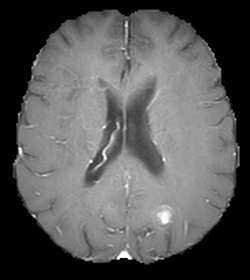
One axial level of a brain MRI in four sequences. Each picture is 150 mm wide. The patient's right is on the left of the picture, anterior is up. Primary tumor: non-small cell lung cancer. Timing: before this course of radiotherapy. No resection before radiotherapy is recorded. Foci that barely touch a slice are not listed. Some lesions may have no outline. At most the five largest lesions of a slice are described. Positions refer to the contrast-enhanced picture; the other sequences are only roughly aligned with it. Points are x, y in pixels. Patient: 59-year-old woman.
T1-weighted post-gadolinium image.
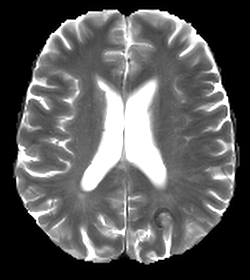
T2-weighted image.
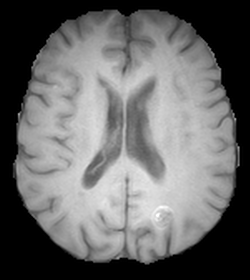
Pre-contrast T1-weighted image.
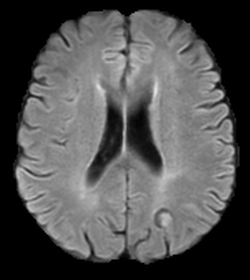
T2 FLAIR image.
A metastatic lesion in the left parietal lobe measures 16 × 15 mm. Edema of 8 × 3 mm is outlined next to it on this slice. In the picture: (164, 215).